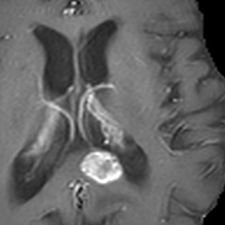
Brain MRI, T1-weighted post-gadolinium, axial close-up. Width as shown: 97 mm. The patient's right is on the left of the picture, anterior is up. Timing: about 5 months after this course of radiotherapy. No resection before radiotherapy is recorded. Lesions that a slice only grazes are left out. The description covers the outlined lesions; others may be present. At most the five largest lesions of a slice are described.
An enhancing mass, 20 × 16 mm, lies in the left cerebral hemisphere. Its center does not enhance, in keeping with necrosis.